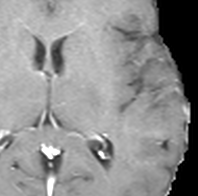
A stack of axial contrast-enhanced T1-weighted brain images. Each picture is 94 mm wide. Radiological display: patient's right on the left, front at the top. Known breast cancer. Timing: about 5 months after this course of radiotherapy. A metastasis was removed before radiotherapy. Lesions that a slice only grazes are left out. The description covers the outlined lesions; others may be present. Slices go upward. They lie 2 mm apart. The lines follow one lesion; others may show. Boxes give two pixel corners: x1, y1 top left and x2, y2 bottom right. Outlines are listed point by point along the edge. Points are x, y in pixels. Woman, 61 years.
Slice 1: the lesion has no outline here.
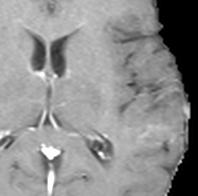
Slice 2: 15 × 6 mm, faint, outline 153,121 162,123 164,128 162,130 152,130 147,135 146,140 139,143 138,134.
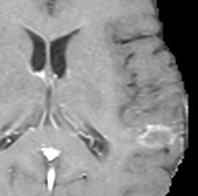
Slice 3: 19 × 13 mm, box x1=138 y1=123 x2=176 y2=151.
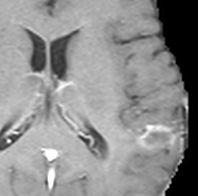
Slice 4: 19 × 14 mm, box x1=138 y1=123 x2=176 y2=153.
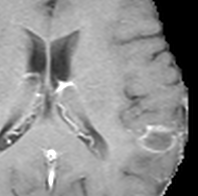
Slice 5: 20 × 16 mm, outline 149,123 166,125 169,127 169,132 166,134 157,131 152,132 147,137 145,143 162,151 164,150 171,139 176,137 178,143 174,150 168,153 152,155 147,151 142,150 136,144 136,140.
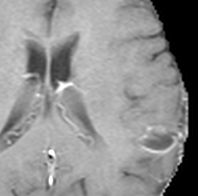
Slice 6: 20 × 16 mm, faint, outline 145,125 160,125 162,127 160,132 147,133 143,141 146,146 156,150 164,150 171,143 174,136 177,136 178,143 175,149 168,155 152,155 140,150 136,144 136,138.
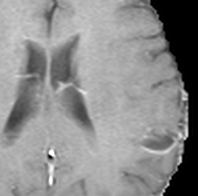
Slice 7: 19 × 15 mm, faint, outline 156,125 162,125 167,131 164,134 152,134 147,139 145,143 150,148 162,151 171,143 172,140 178,141 175,149 164,157 156,157 145,153 138,144 140,136 148,128.
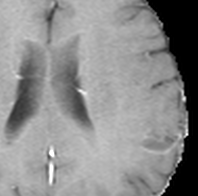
Slice 8: the lesion has no outline here.
There is enhancing tissue at the site of surgery in the left temporoparietal region. It measures 20 × 16 mm in the axial plane and 12 mm in total height, with a volume of 1.2 mL.